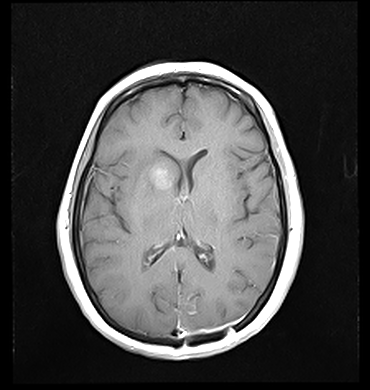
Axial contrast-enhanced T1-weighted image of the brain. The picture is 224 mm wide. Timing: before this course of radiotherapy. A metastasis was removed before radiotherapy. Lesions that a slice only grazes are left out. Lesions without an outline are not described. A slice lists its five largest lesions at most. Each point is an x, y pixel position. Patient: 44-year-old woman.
An enhancing lesion in the right cerebral hemisphere measures 18 × 16 mm. In the picture: (162, 176).